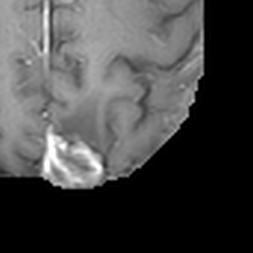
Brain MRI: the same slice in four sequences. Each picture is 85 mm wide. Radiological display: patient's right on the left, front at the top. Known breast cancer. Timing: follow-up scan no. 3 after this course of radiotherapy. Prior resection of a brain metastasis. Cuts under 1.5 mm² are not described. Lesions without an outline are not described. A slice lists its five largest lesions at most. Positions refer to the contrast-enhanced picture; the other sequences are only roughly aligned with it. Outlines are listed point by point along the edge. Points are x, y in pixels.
Post-contrast T1-weighted image.
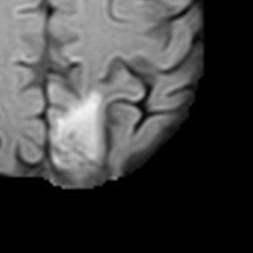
T2 FLAIR image.
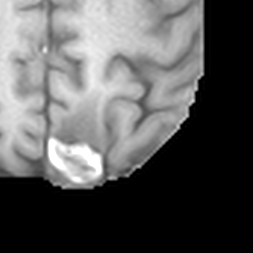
Unenhanced T1-weighted image.
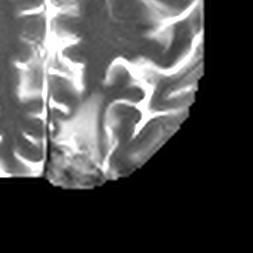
T2-weighted image.
In the left parietal lobe there is enhancing tissue at the operated site, 26 × 20 mm. Its center does not enhance. Edema of 20 × 16 mm is outlined next to it on this slice. Location in the picture: outline (48, 127) (57, 134) (79, 135) (103, 153) (104, 176) (96, 187) (62, 190) (43, 177).